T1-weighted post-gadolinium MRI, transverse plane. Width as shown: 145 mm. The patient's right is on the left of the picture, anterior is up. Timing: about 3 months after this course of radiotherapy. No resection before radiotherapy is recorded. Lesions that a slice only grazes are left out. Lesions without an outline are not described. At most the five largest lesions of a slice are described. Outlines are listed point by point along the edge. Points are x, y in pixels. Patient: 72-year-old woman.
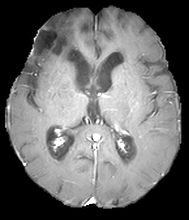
A thin, surface-based enhancing metastasis, 7 × 4 mm, lies over the right frontal region. Location in the picture: outline (43, 26) (49, 27) (50, 31) (43, 31) (42, 30). A metastatic lesion in the left parieto-occipital region measures 11 × 8 mm. In the picture: outline (110, 162) (116, 164) (118, 171) (114, 176) (109, 176) (107, 171) (107, 167).